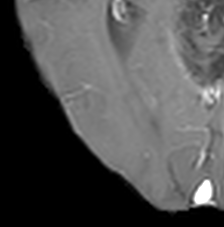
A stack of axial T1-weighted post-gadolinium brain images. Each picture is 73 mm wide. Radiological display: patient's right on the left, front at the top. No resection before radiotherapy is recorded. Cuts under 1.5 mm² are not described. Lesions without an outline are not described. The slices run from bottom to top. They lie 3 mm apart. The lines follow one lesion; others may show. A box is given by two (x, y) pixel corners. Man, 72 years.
Slice 1: the lesion has no outline here.
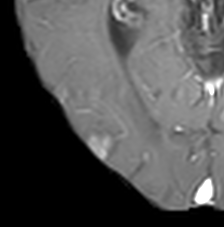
Slice 2: 8 × 7 mm, box (88, 137)-(113, 158).
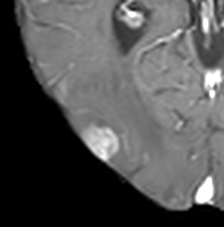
Slice 3: 13 × 10 mm, box (82, 125)-(121, 161).
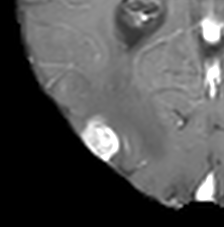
Slice 4: 16 × 14 mm, box (80, 115)-(128, 161).
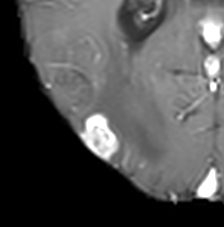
Slice 5: 17 × 13 mm, box (79, 109)-(122, 160).
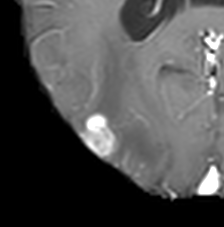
Slice 6: 16 × 11 mm, box (80, 112)-(119, 158).
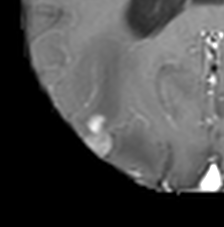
Slice 7: 14 × 9 mm, box (85, 112)-(113, 155).
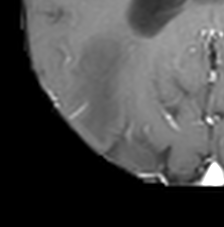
Slice 8: the lesion has no outline here.
- The images show a metastasis in the right parieto-occipital region.
- Overall size: 17 × 13 mm axially, 19 mm craniocaudally; volume 1.9 mL.